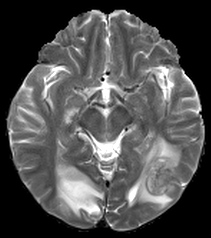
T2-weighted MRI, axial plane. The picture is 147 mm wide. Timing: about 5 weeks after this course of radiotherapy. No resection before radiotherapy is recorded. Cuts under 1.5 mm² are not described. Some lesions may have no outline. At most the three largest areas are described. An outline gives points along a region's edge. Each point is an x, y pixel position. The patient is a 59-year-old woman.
Edema of 54 × 28 mm surrounds a 26 × 17 mm lesion in the left cerebral hemisphere. Extent of the bright signal: outline 158,134 163,137 164,141 178,151 180,161 174,169 169,168 167,164 161,160 157,162 152,167 149,173 147,187 152,194 158,195 164,192 167,196 171,197 172,201 166,203 150,203 140,199 133,206 130,206 129,203 134,198 134,194 140,188 140,176 143,172 147,159 150,156 150,151 154,144 154,140. Edema of 45 × 24 mm surrounds a 10 × 8 mm lesion near the tentorium on the right. Extent of the bright signal: outline 56,169 66,179 75,181 81,180 102,194 102,198 95,202 102,207 101,215 98,218 91,218 87,214 86,211 89,210 91,207 84,199 79,201 79,216 73,213 70,207 58,195 58,190 56,188 58,182 55,178.